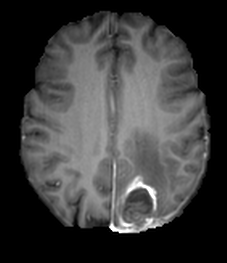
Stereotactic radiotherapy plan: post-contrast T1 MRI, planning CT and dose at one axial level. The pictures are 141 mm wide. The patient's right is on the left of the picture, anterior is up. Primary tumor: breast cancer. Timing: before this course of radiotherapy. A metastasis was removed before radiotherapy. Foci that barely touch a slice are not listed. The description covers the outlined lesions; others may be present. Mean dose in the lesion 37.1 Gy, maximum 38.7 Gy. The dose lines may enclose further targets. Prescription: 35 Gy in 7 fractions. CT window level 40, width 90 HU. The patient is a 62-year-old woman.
In the left parieto-occipital region there is enhancing tissue at the operated site, 33 × 26 mm. Its center does not enhance.
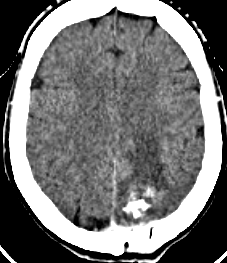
Planning CT at the same level.
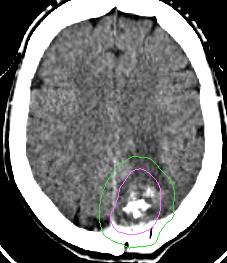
CT with isodose lines: the magenta line is the prescription dose and the green line half of it.
On this slice all or nearly all of the lesion lies inside the prescription line. The prescription dose covers 96% of the lesion's volume. The half-dose line encloses 57 × 46 mm on this slice.